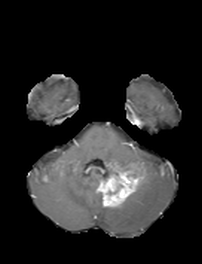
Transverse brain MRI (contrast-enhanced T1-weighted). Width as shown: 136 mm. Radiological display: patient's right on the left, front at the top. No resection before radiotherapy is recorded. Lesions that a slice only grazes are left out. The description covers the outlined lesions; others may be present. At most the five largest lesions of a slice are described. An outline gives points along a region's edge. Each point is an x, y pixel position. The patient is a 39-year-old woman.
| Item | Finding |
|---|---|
| Lesion 1 | enhancing lesion in the left cerebellar hemisphere, 41 × 29 mm; outline (112, 160) (123, 166) (130, 162) (144, 162) (149, 175) (149, 182) (130, 197) (122, 208) (104, 208) (102, 196) (95, 193) (99, 179) (105, 179) (110, 174) (111, 171) (106, 165) |